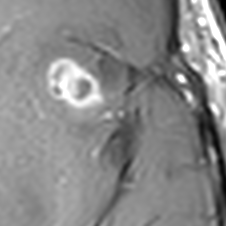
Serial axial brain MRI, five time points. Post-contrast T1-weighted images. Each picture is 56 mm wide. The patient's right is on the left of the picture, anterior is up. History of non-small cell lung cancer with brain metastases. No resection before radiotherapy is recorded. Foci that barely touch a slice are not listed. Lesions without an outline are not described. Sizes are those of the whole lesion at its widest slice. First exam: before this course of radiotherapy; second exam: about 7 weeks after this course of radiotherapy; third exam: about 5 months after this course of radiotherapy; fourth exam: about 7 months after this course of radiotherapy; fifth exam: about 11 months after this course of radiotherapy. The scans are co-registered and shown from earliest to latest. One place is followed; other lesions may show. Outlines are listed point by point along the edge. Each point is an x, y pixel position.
First exam: 20 × 12 mm, 2.5 mL, outline 52,59 74,59 98,79 108,102 94,115 79,119 51,97 45,68.
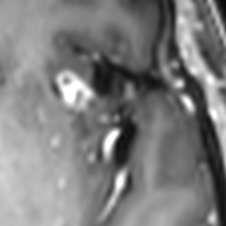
Second exam: 12 × 7 mm, 0.50 mL, outline 60,71 75,72 94,91 95,97 85,111 76,111 63,102 62,94 55,86 55,76.
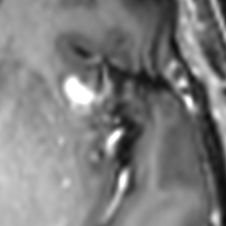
Third exam: 13 × 10 mm, 0.40 mL, outline 72,76 96,91 110,84 115,94 89,115 80,115 71,109 69,100 63,94 63,84.
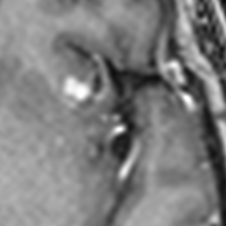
Fourth exam: 12 × 7 mm, 0.40 mL, outline 69,79 97,87 97,104 86,111 68,107 63,102 63,84.
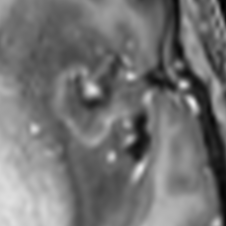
Fifth exam: 23 × 22 mm, 5.1 mL, faint, outline 72,62 118,67 137,83 131,110 95,153 75,142 51,106 51,84.
Target: a lesion in the left cerebral hemisphere. On the second exam, it decreased from 20 to 12 mm. On the third exam, it measures 13 mm, previously 12 mm (volume 0.50 to 0.40 mL). On the fourth exam, it measures 12 mm against 13 mm before (volume 0.40 to 0.40 mL). On the fifth exam, it is larger: 23 mm, previously 12 mm (volume 0.40 to 5.1 mL).